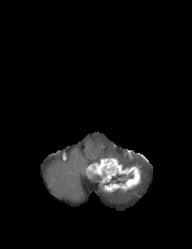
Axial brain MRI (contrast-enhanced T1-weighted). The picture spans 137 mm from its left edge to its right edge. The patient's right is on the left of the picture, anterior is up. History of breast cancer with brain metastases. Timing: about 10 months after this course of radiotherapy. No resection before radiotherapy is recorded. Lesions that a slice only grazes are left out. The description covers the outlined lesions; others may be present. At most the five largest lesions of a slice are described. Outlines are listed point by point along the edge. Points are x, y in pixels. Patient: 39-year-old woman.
An enhancing lesion, 41 × 27 mm, lies in the left cerebellar hemisphere. A small part of it does not enhance. Location in the picture: outline (107, 157) (118, 159) (123, 168) (139, 165) (142, 182) (124, 193) (120, 190) (110, 194) (102, 192) (99, 186) (101, 178) (90, 177) (85, 168).